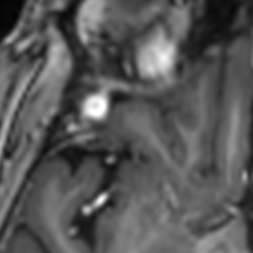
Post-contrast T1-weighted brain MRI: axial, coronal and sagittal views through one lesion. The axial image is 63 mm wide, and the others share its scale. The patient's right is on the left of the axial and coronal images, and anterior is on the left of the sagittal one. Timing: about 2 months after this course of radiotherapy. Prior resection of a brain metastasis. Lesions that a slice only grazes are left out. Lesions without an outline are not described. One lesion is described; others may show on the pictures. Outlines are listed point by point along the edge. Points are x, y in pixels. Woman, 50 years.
Axial: 8 × 7 mm, outline 95,94 106,95 110,99 111,112 94,123 83,117 80,107 84,99.
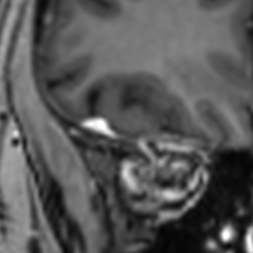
Coronal: 10 × 5 mm, outline 91,110 99,112 109,119 118,128 118,134 105,135 87,127 81,127 79,120 85,113.
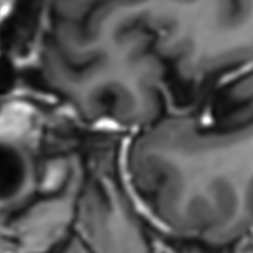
Sagittal: 8 × 6 mm, outline 100,109 115,111 124,121 122,131 97,127 93,115.
- There is an enhancing nodule at the surface of the right frontal region.
- Overall size: 8 × 7 mm axially, 6 mm craniocaudally; volume 0.18 mL.